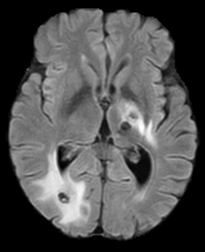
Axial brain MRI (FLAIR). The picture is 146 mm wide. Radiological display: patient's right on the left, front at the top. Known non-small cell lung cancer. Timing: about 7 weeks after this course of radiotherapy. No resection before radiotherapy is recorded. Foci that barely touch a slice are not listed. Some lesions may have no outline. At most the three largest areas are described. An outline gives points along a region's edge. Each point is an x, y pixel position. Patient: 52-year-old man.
Edema of 55 × 34 mm surrounds a 16 × 14 mm lesion in the right parieto-occipital region. Extent of the bright signal: outline 53,151 64,176 72,182 82,180 87,184 84,195 87,207 82,218 70,226 59,223 56,201 45,196 37,184 47,172 49,163 46,156, except outline 66,182 71,182 75,189 75,196 70,203 64,204 58,199 57,191 59,186. A lesion of 12 × 10 mm in the left deep gray matter has surrounding bright signal, in keeping with edema, over 37 × 18 mm. Extent of the bright signal: outline 127,103 136,105 139,108 139,110 143,114 144,122 147,126 150,122 154,123 153,130 151,133 157,142 157,145 155,147 151,147 144,140 144,138 140,134 140,132 135,127 130,126 130,123 135,123 140,118 140,115 138,111 134,109 126,115 126,121 122,119 122,115 124,113 124,107.